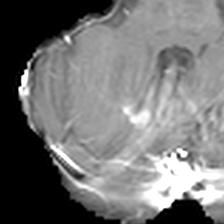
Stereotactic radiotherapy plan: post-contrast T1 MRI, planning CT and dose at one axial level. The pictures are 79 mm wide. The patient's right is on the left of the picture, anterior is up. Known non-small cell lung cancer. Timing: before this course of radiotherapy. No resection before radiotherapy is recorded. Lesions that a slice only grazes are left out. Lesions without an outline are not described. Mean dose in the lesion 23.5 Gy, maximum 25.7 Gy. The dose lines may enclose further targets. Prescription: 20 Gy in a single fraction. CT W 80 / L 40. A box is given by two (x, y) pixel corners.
An enhancing nodule in the right cerebellar hemisphere measures 12 × 8 mm. Location in the picture: box (120, 106)-(152, 129).
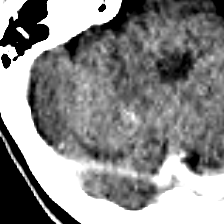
Planning CT at the same level.
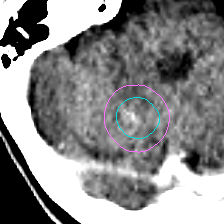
CT with isodose lines: the cyan line is the prescription dose and the magenta line half of it.
On this slice all or nearly all of the lesion lies inside the prescription line. The prescription dose covers 85% of the lesion's volume. The half-dose line encloses 24 × 23 mm on this slice.